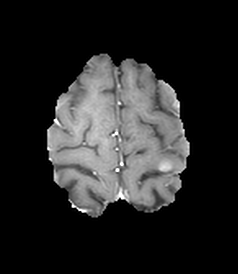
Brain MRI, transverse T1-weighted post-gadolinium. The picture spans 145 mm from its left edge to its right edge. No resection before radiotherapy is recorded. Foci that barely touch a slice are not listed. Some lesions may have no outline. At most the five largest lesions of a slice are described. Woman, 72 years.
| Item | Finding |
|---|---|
| Lesion 1 | enhancing lesion in the left frontoparietal region, 10 × 8 mm |